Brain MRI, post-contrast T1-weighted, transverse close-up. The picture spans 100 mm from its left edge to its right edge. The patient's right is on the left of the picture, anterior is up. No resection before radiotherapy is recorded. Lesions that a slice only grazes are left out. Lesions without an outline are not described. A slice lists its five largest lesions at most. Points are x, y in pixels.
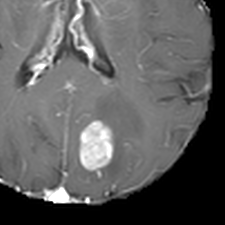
- An enhancing mass in the left parieto-occipital region measures 26 × 17 mm. Location in the picture: (95, 142).